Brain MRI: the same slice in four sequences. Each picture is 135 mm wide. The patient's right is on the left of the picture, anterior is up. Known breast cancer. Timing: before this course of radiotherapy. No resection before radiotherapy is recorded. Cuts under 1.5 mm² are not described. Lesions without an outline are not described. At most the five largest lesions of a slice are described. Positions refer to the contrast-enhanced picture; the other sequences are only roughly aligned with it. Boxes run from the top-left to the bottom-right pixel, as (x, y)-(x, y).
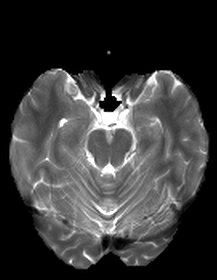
T2-weighted image.
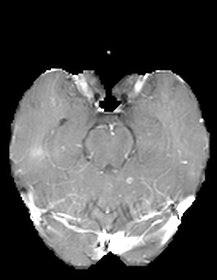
Post-contrast T1-weighted image.
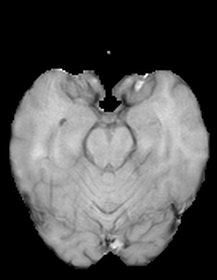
Pre-contrast T1-weighted image.
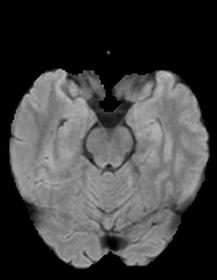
T2 FLAIR image.
- An enhancing lesion, 7 × 5 mm, lies in the left posterior fossa. There is no edema around it at this level. In the picture: box (125, 176)-(134, 184).